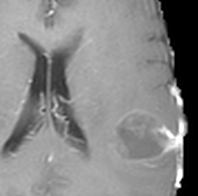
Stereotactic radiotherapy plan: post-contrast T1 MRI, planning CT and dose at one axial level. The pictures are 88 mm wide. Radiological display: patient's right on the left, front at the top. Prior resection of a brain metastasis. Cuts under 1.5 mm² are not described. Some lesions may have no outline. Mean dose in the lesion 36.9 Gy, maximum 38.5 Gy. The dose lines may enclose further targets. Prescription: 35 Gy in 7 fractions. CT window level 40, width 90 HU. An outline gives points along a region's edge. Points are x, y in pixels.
Outlined tissue at the site of surgery, 32 × 28 mm, lies in the left cerebral hemisphere. Its center does not enhance. Location in the picture: outline 135,109 151,109 180,140 159,158 157,168 119,163 109,153 116,121.
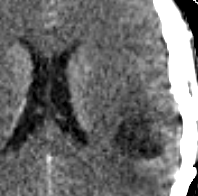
Planning CT at the same level.
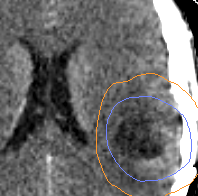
CT with isodose lines: the blue line is the prescription dose and the orange line half of it.
The prescription line encloses all or nearly all of the lesion on this slice. The prescription dose covers 99% of the lesion's volume.